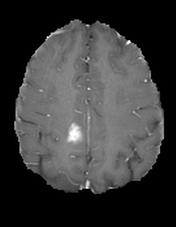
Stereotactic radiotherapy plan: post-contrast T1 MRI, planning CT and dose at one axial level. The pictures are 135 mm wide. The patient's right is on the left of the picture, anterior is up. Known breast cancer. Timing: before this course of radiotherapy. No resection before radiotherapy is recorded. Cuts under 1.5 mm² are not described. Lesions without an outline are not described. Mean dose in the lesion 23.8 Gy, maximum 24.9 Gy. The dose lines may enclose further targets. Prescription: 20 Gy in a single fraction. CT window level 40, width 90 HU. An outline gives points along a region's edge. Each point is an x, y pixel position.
A metastasis in the right frontoparietal region measures 19 × 17 mm. In the picture: outline 72,122 80,124 86,132 86,139 79,146 66,144 67,129.
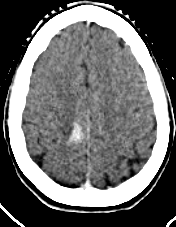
Planning CT at the same level.
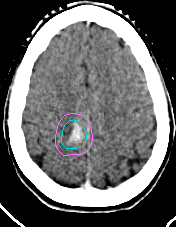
CT with isodose lines: the cyan line is the prescription dose and the magenta line half of it.
Findings: On this slice all or nearly all of the lesion lies inside the prescription line. The prescription dose covers 100% of the lesion's volume. The half-dose line encloses 33 × 30 mm on this slice.